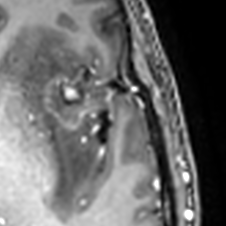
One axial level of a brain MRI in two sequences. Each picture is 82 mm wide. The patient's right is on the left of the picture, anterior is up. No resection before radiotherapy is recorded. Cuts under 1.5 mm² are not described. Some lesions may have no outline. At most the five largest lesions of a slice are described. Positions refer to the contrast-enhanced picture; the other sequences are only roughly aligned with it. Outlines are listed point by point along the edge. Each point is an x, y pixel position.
Post-contrast T1-weighted image.
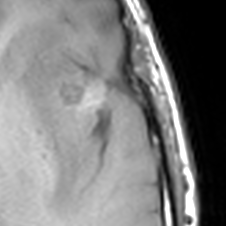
Unenhanced T1-weighted image.
{"lesion 1": "poorly enhancing lesion in the left cerebral hemisphere, 23 × 22 mm; outline 52,76 92,76 103,84 100,109 78,131 58,123 43,105 43,85"}